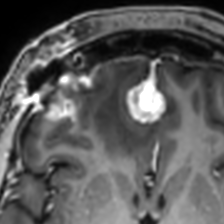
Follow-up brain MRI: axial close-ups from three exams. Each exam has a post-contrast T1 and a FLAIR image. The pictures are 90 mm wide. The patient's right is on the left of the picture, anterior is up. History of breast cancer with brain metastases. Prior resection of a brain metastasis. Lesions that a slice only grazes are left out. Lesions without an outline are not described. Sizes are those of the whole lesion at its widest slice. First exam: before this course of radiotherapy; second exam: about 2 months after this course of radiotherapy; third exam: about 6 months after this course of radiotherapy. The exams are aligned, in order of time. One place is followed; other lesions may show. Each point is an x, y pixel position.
First exam: 20 × 16 mm, 2.9 mL, (146, 104).
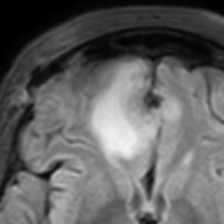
First exam, FLAIR: edema 39 × 35 mm at this level, 13 mL in all.
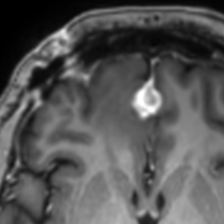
Second exam: 19 × 15 mm, 2.3 mL, (145, 101).
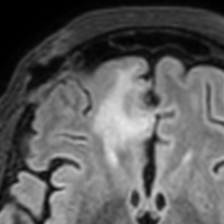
Second exam, FLAIR: edema 36 × 22 mm at this level, 5.3 mL in all.
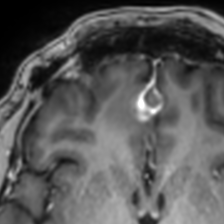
Third exam: 20 × 13 mm, 2.1 mL, (148, 103).
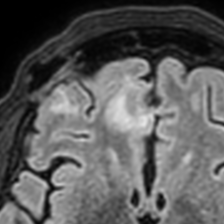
Third exam, FLAIR: edema 18 × 16 mm at this level, 1.1 mL in all.
- A metastasis in the paramedian frontal region is followed.
- On the second exam, it measures 19 mm, previously 20 mm (volume 2.9 to 2.3 mL).
- On the third exam, it measures 20 mm against 19 mm before (volume 2.3 to 2.1 mL).
- Over the same time the edema decreased from 13 to 1.1 mL.